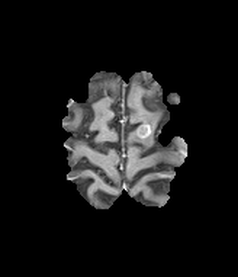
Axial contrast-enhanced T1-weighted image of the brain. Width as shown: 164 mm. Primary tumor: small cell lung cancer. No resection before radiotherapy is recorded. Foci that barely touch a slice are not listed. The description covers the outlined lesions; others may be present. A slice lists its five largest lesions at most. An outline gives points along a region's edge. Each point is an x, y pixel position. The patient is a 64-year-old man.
Findings: There is a metastatic lesion in the left frontal lobe, measuring 12 × 11 mm. Its center does not enhance, in keeping with necrosis. Position: outline 143,123 149,124 153,129 153,134 149,138 138,138 136,135 137,127.
Impression: Enhancing lesion in the left frontal lobe.